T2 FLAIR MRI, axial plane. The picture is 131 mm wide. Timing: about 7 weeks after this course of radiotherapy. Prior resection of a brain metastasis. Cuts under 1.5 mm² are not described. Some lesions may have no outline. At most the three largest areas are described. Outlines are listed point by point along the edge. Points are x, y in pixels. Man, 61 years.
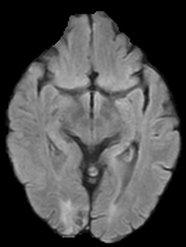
Bright signal of 25 × 13 mm, edema or treatment change, lies around the site of surgery near the tentorium on the right. Extent of the bright signal: outline 64,199 65,200 70,199 73,202 73,205 70,207 64,214 64,220 72,230 76,229 74,233 69,233 61,225 59,221 59,212 60,211 58,209 58,206 60,201.